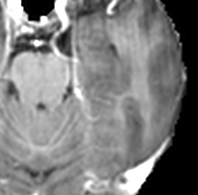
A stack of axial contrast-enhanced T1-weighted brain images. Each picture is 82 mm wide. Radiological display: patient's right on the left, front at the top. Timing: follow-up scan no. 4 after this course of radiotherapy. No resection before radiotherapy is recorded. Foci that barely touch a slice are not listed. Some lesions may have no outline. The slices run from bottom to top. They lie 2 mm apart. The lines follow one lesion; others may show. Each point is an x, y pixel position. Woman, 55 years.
Slice 1: the lesion has no outline here.
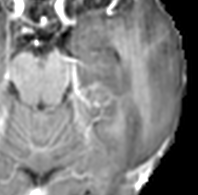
Slice 2: 14 × 12 mm, faint, (98, 93).
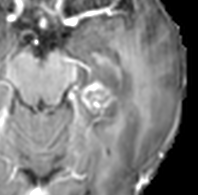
Slice 3: 15 × 14 mm, with a necrotic core, (96, 96).
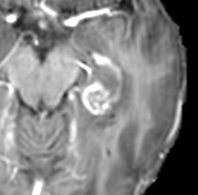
Slice 4: 17 × 16 mm, with a necrotic core, (98, 97).
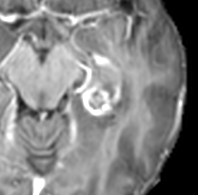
Slice 5: 22 × 18 mm, with a necrotic core, (102, 96).
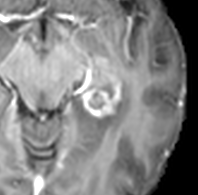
Slice 6: 20 × 17 mm, with a necrotic core, (103, 98).
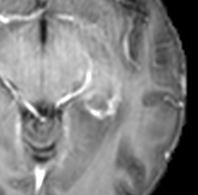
Slice 7: 20 × 16 mm, with a necrotic core, (101, 103).
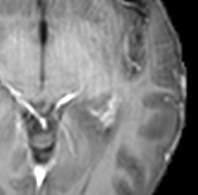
Slice 8: 19 × 13 mm, with a necrotic core, (105, 98).
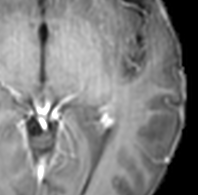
Slice 9: 7 × 5 mm, faint, (104, 107).
- There is a metastasis in the left cerebral hemisphere.
- Overall size: 22 × 18 mm axially, 15 mm craniocaudally; volume 2.5 mL.
- The non-enhancing core makes up 15% of its volume.